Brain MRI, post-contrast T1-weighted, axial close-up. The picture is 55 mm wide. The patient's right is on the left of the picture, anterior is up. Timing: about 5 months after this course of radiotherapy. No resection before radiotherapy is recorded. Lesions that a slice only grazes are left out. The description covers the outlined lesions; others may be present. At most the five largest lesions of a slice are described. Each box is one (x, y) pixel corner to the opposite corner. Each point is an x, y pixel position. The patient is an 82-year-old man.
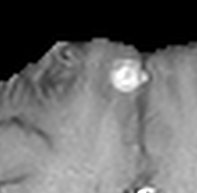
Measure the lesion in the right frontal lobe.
About 11 × 10 mm.
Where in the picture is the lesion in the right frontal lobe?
Box (111, 59) to (148, 92).
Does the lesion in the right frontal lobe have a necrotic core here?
No necrotic core is outlined in it.